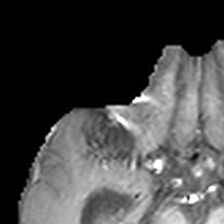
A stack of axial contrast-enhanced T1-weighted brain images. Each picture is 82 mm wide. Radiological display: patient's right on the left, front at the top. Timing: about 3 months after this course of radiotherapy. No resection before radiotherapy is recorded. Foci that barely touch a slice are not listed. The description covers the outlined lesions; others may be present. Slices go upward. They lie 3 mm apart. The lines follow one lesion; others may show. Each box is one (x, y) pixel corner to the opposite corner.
Slice 1: the lesion has no outline here.
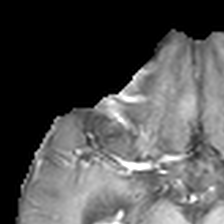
Slice 2: 9 × 7 mm, box (100, 100) to (122, 119).
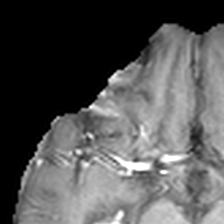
Slice 3: 11 × 7 mm, box (93, 97) to (122, 116).
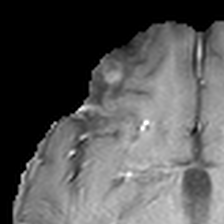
Slice 4: 20 × 13 mm, with a necrotic core, box (82, 67) to (124, 111).
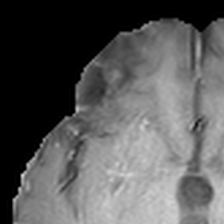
Slice 5: 21 × 15 mm, with a necrotic core, box (75, 62) to (122, 111).
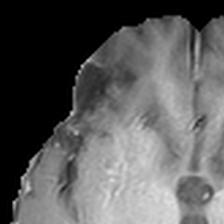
Slice 6: 23 × 15 mm, with a necrotic core, box (72, 56) to (114, 119).
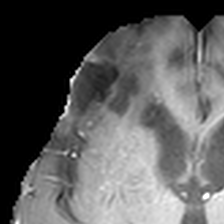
Slice 7: 6 × 4 mm, box (86, 54) to (102, 65).
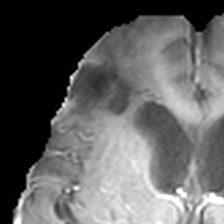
Slice 8: 7 × 4 mm, box (84, 56) to (103, 67).
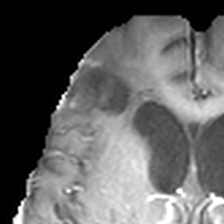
Slice 9: 7 × 4 mm, box (82, 59) to (100, 67).
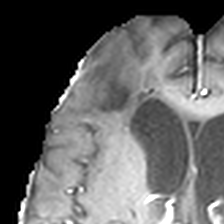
Slice 10: the lesion has no outline here.
{"lesion": "sheet-like enhancing lesion over the right frontal region", "size": "23 mm in the axial plane and 24 mm in height, 2.1 mL", "necrotic core": "46%"}